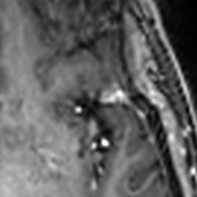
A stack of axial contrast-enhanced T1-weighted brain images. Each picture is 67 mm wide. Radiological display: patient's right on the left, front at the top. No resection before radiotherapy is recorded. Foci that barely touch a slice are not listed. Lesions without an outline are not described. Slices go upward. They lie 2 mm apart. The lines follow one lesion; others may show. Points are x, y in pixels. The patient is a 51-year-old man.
Slice 1: the lesion has no outline here.
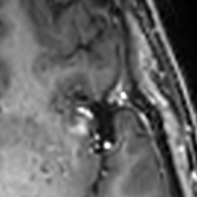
Slice 2: 6 × 5 mm, (80, 127).
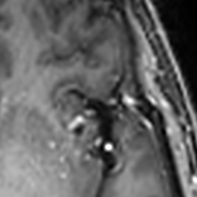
Slice 3: 8 × 6 mm, (79, 119).
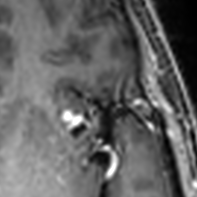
Slice 4: 12 × 7 mm, (72, 119).
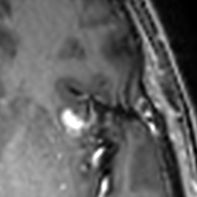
Slice 5: 13 × 10 mm, (75, 125).
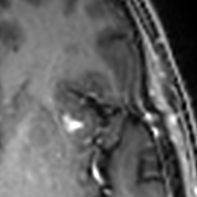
Slice 6: 8 × 6 mm, (72, 125).
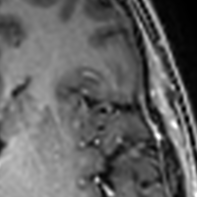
Slice 7: 4 mm, faint, (76, 124).
Findings: There is an enhancing lesion in the left subinsular region. It measures 13 × 10 mm in the axial plane and 12 mm in total height, with a volume of 0.40 mL.